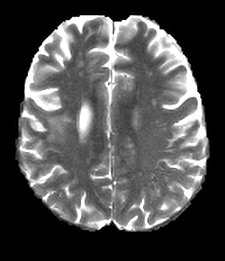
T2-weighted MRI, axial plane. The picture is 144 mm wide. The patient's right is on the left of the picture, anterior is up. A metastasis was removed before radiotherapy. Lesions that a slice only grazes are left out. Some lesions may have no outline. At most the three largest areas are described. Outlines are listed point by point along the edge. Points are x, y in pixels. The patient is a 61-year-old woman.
- An area of bright signal 21 × 15 mm across, edema or treatment change, touches no outlined lesion on this slice. Extent of the bright signal: outline 62,114 71,123 64,127 63,144 59,147 47,141 48,120 54,119.